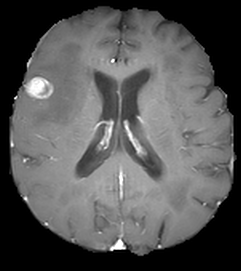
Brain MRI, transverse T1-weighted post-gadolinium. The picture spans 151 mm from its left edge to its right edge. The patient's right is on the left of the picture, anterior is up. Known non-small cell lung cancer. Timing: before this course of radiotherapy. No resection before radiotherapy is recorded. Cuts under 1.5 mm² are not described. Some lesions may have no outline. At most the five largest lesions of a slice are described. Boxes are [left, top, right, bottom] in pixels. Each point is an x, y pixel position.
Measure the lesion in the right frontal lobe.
About 23 × 19 mm.
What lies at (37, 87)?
In the right frontal lobe there is an enhancing metastasis, 23 × 19 mm.
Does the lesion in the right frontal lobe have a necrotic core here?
No necrotic core is outlined in it.